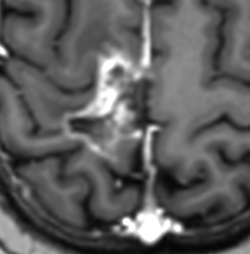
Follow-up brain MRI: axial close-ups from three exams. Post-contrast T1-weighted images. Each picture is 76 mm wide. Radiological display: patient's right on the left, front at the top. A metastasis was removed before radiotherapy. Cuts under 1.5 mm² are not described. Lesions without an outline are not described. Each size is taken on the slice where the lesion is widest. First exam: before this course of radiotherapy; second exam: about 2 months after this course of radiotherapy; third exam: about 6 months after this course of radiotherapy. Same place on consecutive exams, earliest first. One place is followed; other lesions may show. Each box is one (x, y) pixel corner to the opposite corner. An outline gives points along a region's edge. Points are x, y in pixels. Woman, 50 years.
First exam: 36 × 26 mm, 3.9 mL in two parts, box (61, 48) to (140, 163).
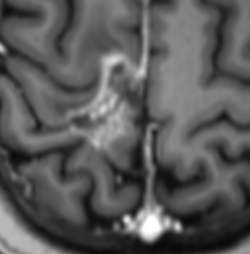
Second exam: 34 × 23 mm, 3.8 mL, outline 109,48 124,53 130,50 143,63 144,75 132,78 121,62 114,71 117,80 112,86 118,100 127,102 127,109 124,114 124,135 108,149 93,147 70,132 64,114 73,107 83,106 96,93 100,82 101,55.
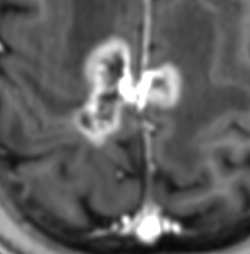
Third exam: 44 × 30 mm, 16 mL, box (71, 35) to (183, 146).
- The images follow enhancing tissue at the site of surgery in the right frontoparietal region.
- On the second exam, it has a volume of 3.8 mL, previously 3.9 mL.
- On the third exam, it is larger: 44 mm, previously 34 mm.